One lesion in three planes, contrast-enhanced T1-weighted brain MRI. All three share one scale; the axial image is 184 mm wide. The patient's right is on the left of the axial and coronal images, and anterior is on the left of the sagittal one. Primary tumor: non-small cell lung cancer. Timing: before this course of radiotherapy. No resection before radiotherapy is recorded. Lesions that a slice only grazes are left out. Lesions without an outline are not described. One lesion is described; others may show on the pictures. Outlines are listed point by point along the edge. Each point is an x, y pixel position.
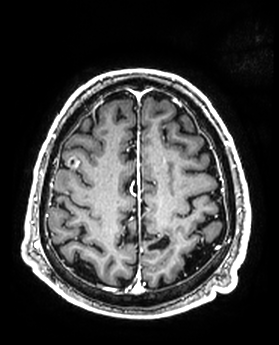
Axial: 11 × 11 mm, outline (72, 155) (78, 157) (82, 163) (75, 171) (70, 170) (66, 165) (67, 159).
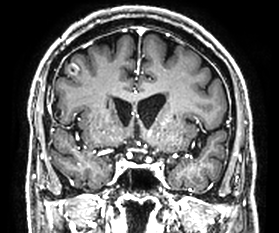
Coronal: 10 × 10 mm, outline (71, 62) (76, 62) (81, 67) (79, 75) (76, 77) (66, 72) (66, 67).
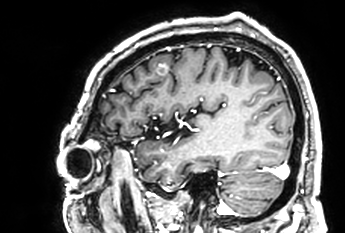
Sagittal: 11 × 10 mm, outline (160, 62) (169, 64) (171, 70) (164, 77) (158, 76) (155, 70).
- The images show a metastasis in the right frontal lobe.
- Overall size: 11 × 11 mm axially, 10 mm craniocaudally; volume 0.43 mL.
- The non-enhancing core makes up 5% of its volume.